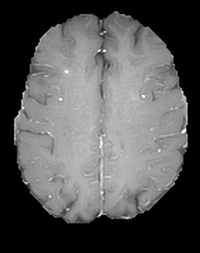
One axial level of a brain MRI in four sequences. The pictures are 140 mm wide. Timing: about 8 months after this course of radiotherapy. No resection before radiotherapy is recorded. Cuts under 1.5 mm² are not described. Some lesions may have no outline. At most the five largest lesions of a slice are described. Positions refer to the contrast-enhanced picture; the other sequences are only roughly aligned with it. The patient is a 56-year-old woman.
T1-weighted post-gadolinium image.
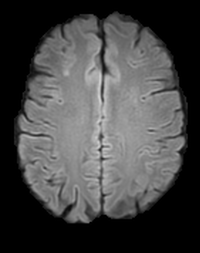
T2 FLAIR image.
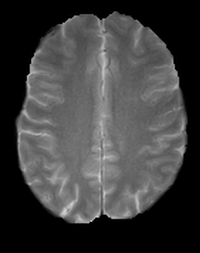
T2-weighted image.
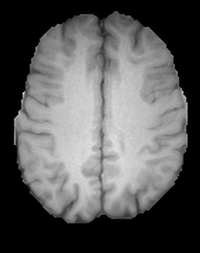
Unenhanced T1-weighted image.
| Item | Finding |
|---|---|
| Lesion 1 | enhancing lesion in the right frontal lobe, 5 mm, edema 14 × 8 mm |